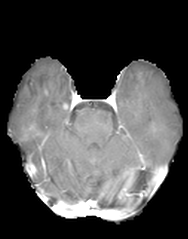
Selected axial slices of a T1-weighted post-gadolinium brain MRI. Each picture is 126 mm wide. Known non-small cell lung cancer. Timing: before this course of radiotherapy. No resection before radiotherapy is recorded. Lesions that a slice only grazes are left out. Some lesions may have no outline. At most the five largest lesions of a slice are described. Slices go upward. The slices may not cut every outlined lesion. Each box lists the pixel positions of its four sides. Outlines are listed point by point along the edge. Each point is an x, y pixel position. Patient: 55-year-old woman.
Slice 1: Enhancing nodule in the right temporal lobe, 6 × 4 mm.
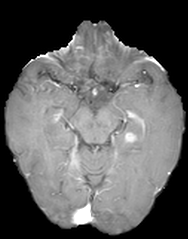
Slice 2: Enhancing metastasis in the left temporal lobe, 10 × 9 mm.
- The exam shows two outlined metastases, 0.66 mL in all.
- The largest by volume, 10 × 9 mm, is in the left temporal lobe.